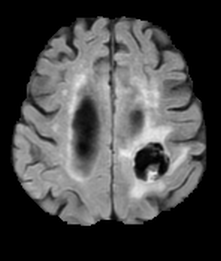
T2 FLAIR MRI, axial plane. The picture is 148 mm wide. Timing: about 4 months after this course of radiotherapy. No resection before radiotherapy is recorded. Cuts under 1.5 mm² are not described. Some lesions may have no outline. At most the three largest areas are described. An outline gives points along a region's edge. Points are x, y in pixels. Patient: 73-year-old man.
{"edema 1": "57 × 36 mm in the left frontoparietal region; outline 149,116 157,125 171,125 174,129 166,142 158,139 144,139 138,142 133,148 132,153 133,169 135,174 142,181 153,182 163,179 166,187 161,192 150,192 137,201 131,199 128,195 130,184 121,170 121,163 118,160 118,150 124,147 125,143 141,130 145,118", "edema 2": "23 × 10 mm; outline 182,146 189,147 187,158 172,175 168,175 172,166 173,152"}